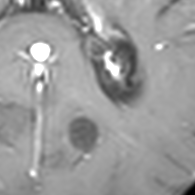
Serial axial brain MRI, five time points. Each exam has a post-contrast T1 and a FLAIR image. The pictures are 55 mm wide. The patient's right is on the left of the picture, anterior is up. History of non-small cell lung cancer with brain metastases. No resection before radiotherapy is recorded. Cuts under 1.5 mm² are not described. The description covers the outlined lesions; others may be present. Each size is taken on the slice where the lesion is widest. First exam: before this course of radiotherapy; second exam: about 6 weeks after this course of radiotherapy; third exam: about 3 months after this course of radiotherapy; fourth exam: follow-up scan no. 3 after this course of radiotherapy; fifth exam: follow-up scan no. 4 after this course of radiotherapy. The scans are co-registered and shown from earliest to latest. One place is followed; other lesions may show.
First exam: 14 × 12 mm, 1.0 mL, faint.
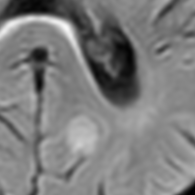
First exam, FLAIR: no edema outlined at this level.
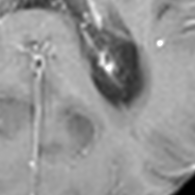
Second exam: 11 × 10 mm, 0.44 mL, faint.
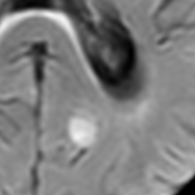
Second exam, FLAIR: no edema outlined at this level.
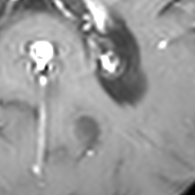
Third exam: 11 × 8 mm, 0.39 mL, faint.
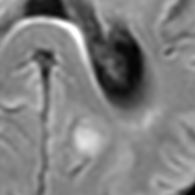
Third exam, FLAIR: edema 11 × 6 mm at this level, 0.36 mL in all.
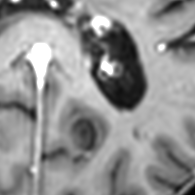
Fourth exam: 13 × 11 mm, 0.54 mL, faint.
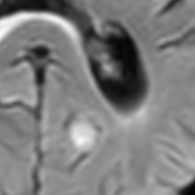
Fourth exam, FLAIR: no edema outlined at this level.
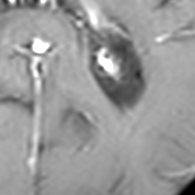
Fifth exam: 16 × 10 mm, 0.71 mL, faint.
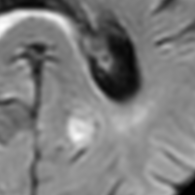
Fifth exam, FLAIR: no edema outlined at this level.
Target: a metastasis in the left parieto-occipital region. On the second exam, it decreased from 14 to 11 mm. On the third exam, it measures 11 mm against 11 mm before (volume 0.44 to 0.39 mL). On the fourth exam, it measures 13 mm, previously 11 mm (volume 0.39 to 0.54 mL). On the fifth exam, it measures 16 mm against 13 mm before (volume 0.54 to 0.71 mL).